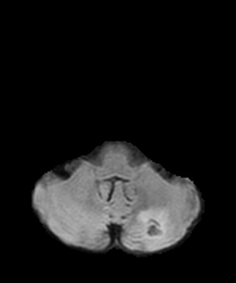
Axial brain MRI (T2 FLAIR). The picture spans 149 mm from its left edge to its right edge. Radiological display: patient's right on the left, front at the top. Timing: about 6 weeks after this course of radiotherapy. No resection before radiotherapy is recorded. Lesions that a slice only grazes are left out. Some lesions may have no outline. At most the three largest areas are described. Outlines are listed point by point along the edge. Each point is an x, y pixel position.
Findings: Bright signal of 20 × 12 mm, edema or treatment change, borders a 20 × 14 mm lesion in the left cerebellar hemisphere. Extent of the bright signal: outline (143, 212) (148, 213) (152, 217) (152, 216) (157, 217) (160, 213) (163, 213) (162, 216) (165, 218) (165, 230) (166, 233) (163, 232) (164, 230) (157, 220) (155, 219) (149, 219) (147, 222) (143, 222) (140, 219) (140, 215).
Impression: Perilesional edema.